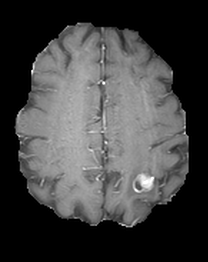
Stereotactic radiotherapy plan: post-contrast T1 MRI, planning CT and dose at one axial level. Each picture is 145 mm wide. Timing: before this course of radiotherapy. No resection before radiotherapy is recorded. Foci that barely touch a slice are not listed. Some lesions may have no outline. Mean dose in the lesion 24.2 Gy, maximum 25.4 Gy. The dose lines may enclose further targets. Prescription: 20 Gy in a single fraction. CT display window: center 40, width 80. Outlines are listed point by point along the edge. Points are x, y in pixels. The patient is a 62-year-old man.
There is an enhancing metastasis in the left parietal lobe, measuring 18 × 14 mm. Its center does not enhance, in keeping with necrosis. In the picture: outline (141, 173) (154, 176) (156, 181) (153, 184) (153, 188) (148, 192) (136, 193) (133, 189) (133, 181).
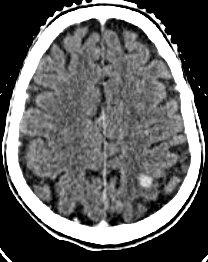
Planning CT at the same level.
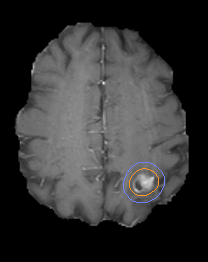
MRI with isodose lines: the orange line is the prescription dose and the blue line half of it.
- On this slice all or nearly all of the lesion lies inside the prescription line.
- The prescription dose covers 97% of the lesion's volume.
- The half-dose line encloses 30 × 27 mm on this slice.